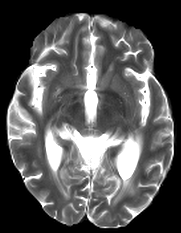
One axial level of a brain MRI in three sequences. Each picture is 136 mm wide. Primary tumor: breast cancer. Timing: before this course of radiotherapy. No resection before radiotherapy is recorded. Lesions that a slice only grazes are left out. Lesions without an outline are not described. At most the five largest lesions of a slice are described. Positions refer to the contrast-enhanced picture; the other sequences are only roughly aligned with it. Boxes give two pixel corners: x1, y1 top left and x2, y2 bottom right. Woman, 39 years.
T2-weighted image.
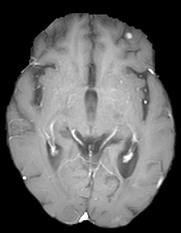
Contrast-enhanced T1-weighted image.
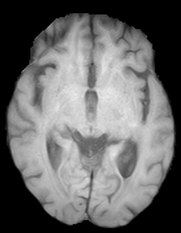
Unenhanced T1-weighted image.
{"lesion 1": "enhancing metastasis at the surface of the left frontal lobe, 8 × 6 mm, edema 5 × 2 mm beside it; box x1=124 y1=32 x2=134 y2=40"}